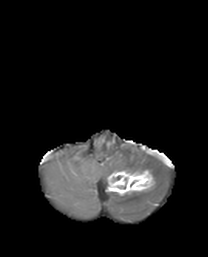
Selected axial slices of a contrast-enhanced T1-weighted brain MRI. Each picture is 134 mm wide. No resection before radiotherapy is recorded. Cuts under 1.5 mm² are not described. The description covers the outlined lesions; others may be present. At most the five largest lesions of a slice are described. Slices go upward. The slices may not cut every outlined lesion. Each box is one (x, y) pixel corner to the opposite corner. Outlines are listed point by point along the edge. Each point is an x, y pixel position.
Slice 1: Metastasis in the left cerebellar hemisphere, 33 × 20 mm, outline 117,168 133,171 150,168 156,176 156,187 149,192 132,192 124,196 119,196 116,192 107,192 108,177.
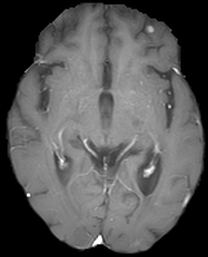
Slice 2: Enhancing metastasis at the surface of the left frontal lobe, 8 × 6 mm, outline 148,23 157,29 154,35 144,32.
Two metastases are outlined on this exam, with a total volume of 8.5 mL. The largest by volume lies in the left cerebellar hemisphere and measures 33 × 20 mm. Supratentorial: one; infratentorial: one.